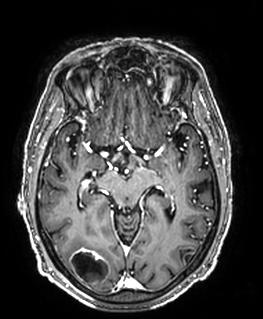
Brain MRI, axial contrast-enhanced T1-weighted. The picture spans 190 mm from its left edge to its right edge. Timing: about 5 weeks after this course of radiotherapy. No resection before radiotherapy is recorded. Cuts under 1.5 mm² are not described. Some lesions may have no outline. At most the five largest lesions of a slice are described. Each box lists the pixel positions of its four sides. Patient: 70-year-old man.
- There is a ring-enhancing lesion in the right parieto-occipital region, measuring 31 × 25 mm. A rim of enhancement surrounds a non-enhancing core. In the picture: box left=69, top=247, right=108, bottom=285.